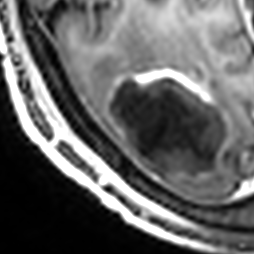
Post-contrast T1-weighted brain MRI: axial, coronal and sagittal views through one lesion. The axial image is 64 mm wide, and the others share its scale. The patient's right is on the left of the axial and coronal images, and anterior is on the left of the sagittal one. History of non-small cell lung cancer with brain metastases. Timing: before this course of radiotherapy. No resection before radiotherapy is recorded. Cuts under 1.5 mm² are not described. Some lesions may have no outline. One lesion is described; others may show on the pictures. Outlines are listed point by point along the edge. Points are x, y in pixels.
Axial: 33 × 26 mm, outline 159,64 197,74 217,99 225,140 202,174 153,173 112,115 114,80.
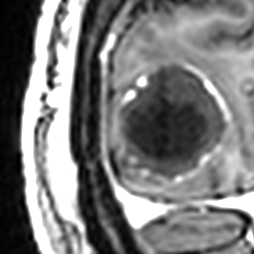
Coronal: 30 × 26 mm, outline 167,64 199,67 230,107 208,160 178,179 135,168 120,139 125,93.
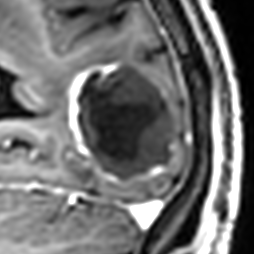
Sagittal: 33 × 30 mm, outline 111,62 152,78 177,116 165,170 153,179 113,181 93,159 76,170 66,156 70,79.
{"lesion": "largely necrotic metastasis in the right parieto-occipital region", "size": "33 × 26 mm axial, 30 mm high, 11 mL", "necrotic core": "80%"}